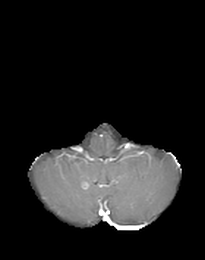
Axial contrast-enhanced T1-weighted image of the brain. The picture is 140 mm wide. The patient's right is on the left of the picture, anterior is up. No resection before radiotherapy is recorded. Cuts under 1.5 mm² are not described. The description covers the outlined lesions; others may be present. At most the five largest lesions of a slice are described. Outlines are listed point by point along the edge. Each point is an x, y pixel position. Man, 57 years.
A lesion, 6 × 6 mm, lies in the right cerebellar hemisphere. It barely stands out from the surrounding brain here. In the picture: outline (82, 182) (88, 182) (89, 188) (82, 189) (80, 186).